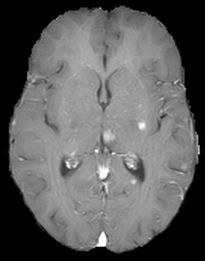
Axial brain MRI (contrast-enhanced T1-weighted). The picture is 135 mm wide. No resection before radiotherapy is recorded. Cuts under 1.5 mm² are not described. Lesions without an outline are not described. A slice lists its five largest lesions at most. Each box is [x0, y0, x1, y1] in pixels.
Near the midline there is an enhancing lesion, 9 × 9 mm. Location in the picture: box [103, 129, 115, 142]. There is a metastasis in the left subinsular region, measuring 6 × 6 mm. Location in the picture: box [138, 121, 147, 130]. There is a poorly enhancing lesion in the left temporal lobe, measuring 6 × 4 mm. In the picture: box [181, 163, 188, 171].